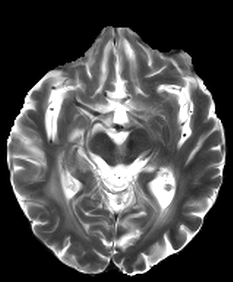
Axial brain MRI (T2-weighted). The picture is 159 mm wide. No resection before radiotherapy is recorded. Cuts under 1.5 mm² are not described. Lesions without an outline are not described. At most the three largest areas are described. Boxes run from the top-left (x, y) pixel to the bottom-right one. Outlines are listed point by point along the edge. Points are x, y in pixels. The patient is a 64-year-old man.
{"edema 1": "58 × 23 mm; outline 55,161 61,162 63,179 66,183 67,191 72,198 75,214 85,227 89,238 87,240 73,231 65,230 63,228 64,218 61,209 57,205 44,205 41,203 42,192 49,180 51,168", "edema 2": "9 × 5 mm; box (30, 205) to (42, 215)"}